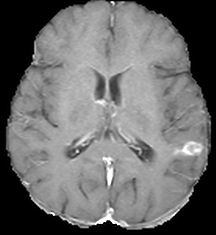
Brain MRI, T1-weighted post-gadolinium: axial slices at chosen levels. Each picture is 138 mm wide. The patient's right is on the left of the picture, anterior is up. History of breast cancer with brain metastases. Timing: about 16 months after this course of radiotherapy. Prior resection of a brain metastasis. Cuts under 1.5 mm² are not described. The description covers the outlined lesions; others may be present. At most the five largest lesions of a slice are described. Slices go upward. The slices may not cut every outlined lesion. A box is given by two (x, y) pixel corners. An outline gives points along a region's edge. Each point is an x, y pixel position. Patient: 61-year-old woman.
Slice 1: Enhancing tissue at the operated site in the left temporoparietal region, 21 × 12 mm, outline (189, 140) (199, 140) (203, 144) (203, 151) (198, 156) (195, 158) (188, 158) (182, 155) (172, 154) (175, 147) (180, 147), except outline (192, 145) (194, 147) (193, 153) (188, 151) (188, 147).
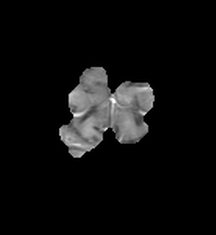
Slice 2: Faint lesion at the surface of the right frontoparietal region, 6 × 4 mm, outline (66, 133) (72, 135) (65, 142) (63, 136).
A single metastasis is outlined at the surface of the right frontoparietal region: 6 × 4 mm, 0.04 mL. Outlined tissue at the operated site in the left temporoparietal region measures 21 × 12 mm.